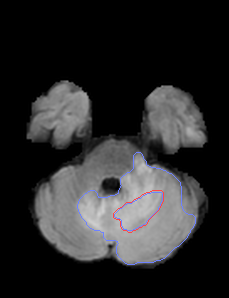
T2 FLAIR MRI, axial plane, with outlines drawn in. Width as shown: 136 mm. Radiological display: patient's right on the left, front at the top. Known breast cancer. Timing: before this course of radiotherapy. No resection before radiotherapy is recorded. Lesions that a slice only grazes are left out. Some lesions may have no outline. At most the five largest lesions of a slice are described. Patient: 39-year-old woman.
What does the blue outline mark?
Edema, covering 21.8 cm² of this slice.
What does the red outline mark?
There is a metastasis in the left cerebellar hemisphere, measuring 33 × 17 mm.